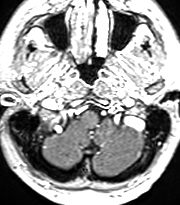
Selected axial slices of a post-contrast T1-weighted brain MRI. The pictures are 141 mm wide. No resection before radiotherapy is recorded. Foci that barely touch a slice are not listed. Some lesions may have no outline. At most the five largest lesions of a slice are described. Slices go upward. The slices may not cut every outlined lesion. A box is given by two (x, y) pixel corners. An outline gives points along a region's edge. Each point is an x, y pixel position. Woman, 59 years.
Slice 1: Faint lesion in the left cerebellar hemisphere, 10 × 6 mm, outline (111, 127) (116, 127) (116, 132) (112, 136) (107, 136) (106, 133).
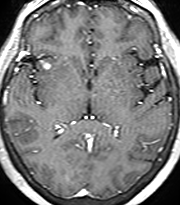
Slice 2: Metastasis in the right fronto-insular region, 12 × 8 mm, outline (40, 58) (43, 58) (46, 61) (52, 63) (52, 68) (50, 70) (44, 70) (39, 64) (39, 59).
- Number of metastases: two; total tumor volume 0.43 mL.
- The largest by volume, 12 × 8 mm, is in the right fronto-insular region.
- Supratentorial: one; infratentorial: one.